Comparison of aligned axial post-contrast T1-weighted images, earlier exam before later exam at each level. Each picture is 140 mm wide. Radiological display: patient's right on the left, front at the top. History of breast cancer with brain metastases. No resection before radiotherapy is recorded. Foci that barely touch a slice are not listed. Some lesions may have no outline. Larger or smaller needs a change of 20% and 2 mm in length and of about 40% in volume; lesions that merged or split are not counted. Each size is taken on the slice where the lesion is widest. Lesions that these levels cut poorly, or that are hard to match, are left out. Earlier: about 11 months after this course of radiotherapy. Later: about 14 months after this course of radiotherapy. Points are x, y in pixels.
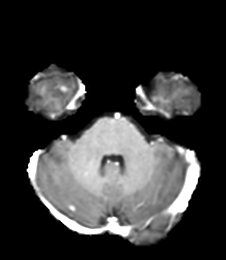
Level 1, earlier: lesion near the tentorium on the right, 7 mm, (71, 207).
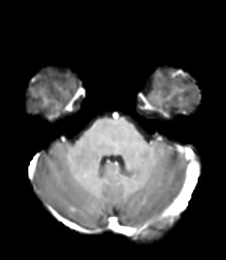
Level 1, later: the lesion near the tentorium on the right measures 6 mm, previously 7 mm (volume 0.07 to 0.07 mL), (72, 209).
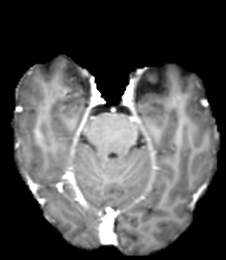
Level 2, earlier: no lesion outlined.
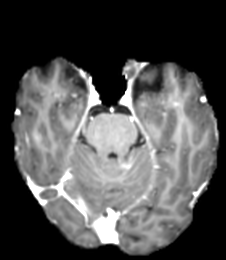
Level 2, later: the lesion in the left temporal lobe was not there before and measures 4 mm, (174, 104).
Findings: Outlined metastases on the whole exam: one earlier, two now. Their volume is 0.11 mL, previously 0.07 mL. Among the lesions described: one new.